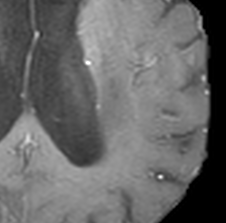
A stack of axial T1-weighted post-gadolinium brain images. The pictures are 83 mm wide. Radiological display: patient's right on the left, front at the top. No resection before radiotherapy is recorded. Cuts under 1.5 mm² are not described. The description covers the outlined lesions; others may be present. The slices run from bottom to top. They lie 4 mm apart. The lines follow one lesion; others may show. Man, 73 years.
Slice 1: the lesion has no outline here.
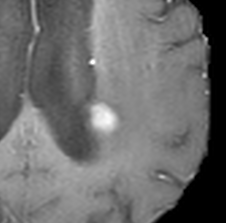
Slice 2: 13 × 11 mm.
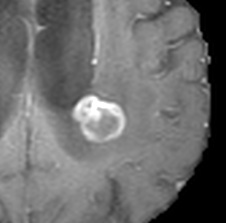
Slice 3: 21 × 18 mm, with a necrotic core.
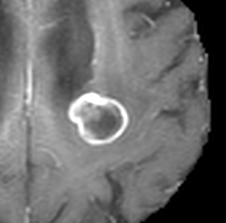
Slice 4: 24 × 21 mm, with a necrotic core.
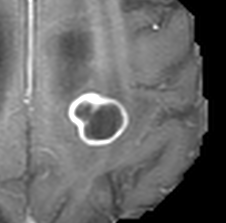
Slice 5: 24 × 20 mm, with a necrotic core.
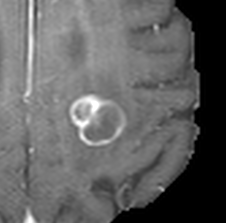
Slice 6: 22 × 19 mm, with a necrotic core.
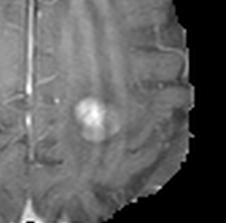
Slice 7: 19 × 16 mm.
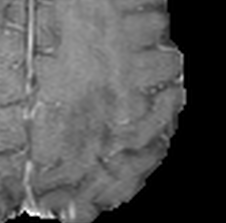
Slice 8: the lesion has no outline here.
There is a centrally necrotic metastasis in the left frontoparietal region. Overall size: 24 × 21 mm axially, 25 mm craniocaudally; volume 6.2 mL. The non-enhancing core makes up 34% of its volume.